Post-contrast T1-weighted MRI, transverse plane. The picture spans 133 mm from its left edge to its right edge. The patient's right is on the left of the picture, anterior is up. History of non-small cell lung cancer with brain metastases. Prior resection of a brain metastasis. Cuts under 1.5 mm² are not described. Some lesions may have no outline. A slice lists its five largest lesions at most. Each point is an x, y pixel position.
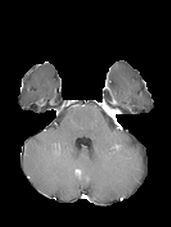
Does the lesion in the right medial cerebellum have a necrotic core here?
No necrotic core is outlined in it.
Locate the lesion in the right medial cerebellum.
(77, 172).
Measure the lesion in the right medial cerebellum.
About 10 × 7 mm.